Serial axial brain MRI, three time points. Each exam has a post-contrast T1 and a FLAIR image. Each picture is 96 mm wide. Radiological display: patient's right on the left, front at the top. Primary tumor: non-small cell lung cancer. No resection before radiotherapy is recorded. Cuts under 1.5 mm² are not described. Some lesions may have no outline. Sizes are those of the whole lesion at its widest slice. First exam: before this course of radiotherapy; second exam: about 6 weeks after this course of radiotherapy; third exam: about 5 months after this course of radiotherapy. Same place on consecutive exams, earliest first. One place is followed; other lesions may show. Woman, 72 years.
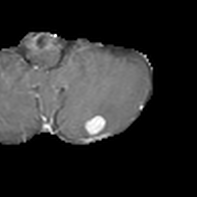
First exam: 13 × 9 mm, 0.77 mL.
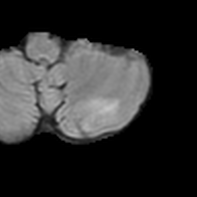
First exam, FLAIR: edema 24 × 18 mm at this level, 4.1 mL in all.
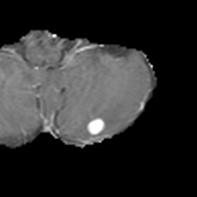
Second exam: 10 × 8 mm, 0.59 mL.
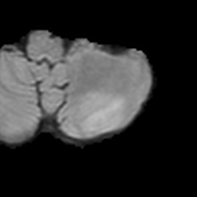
Second exam, FLAIR: edema 31 × 21 mm at this level, 4.4 mL in all.
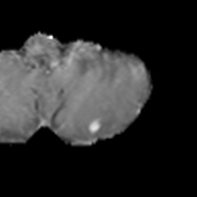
Third exam: 10 × 7 mm, 0.39 mL.
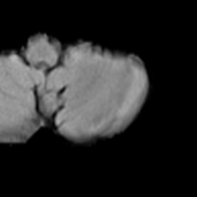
Third exam, FLAIR: no edema outlined at this level.
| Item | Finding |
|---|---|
| Lesion | metastasis in the left cerebellar hemisphere |
| Second exam | measures 10 mm against 13 mm before (volume 0.77 to 0.59 mL) |
| Third exam | measures 10 mm against 10 mm before (volume 0.59 to 0.39 mL) |
| Edema | decreased, 4.1 to 0 mL |